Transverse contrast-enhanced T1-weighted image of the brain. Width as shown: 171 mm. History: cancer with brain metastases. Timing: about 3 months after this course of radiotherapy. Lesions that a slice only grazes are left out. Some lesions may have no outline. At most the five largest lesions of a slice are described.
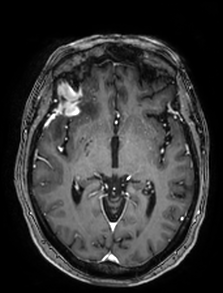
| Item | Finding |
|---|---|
| Lesion 1 | enhancing metastasis in the right frontotemporal region, 29 × 22 mm |